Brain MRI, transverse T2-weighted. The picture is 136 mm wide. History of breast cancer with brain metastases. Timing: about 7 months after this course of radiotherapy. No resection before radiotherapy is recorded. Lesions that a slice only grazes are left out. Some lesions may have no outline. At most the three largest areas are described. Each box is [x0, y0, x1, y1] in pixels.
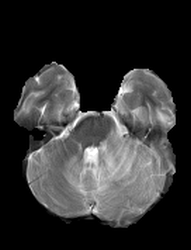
Findings: Bright signal of 74 × 67 mm, edema or treatment change, lies around a 30 × 17 mm lesion in the left cerebellar hemisphere. Extent of the bright signal: box [60, 124, 162, 218].
Impression: Perilesional edema.